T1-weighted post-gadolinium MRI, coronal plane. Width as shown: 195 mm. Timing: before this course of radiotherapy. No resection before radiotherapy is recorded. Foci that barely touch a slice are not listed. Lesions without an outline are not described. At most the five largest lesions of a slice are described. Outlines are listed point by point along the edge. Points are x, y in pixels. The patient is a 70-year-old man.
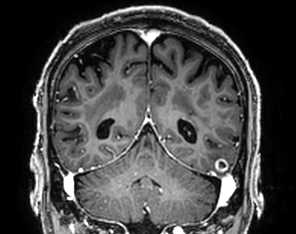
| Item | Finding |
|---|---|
| Lesion 1 | enhancing lesion in the left temporal lobe, 12 × 11 mm, necrotic center; outline 219,157 223,157 228,161 230,166 229,171 225,173 218,173 215,171 213,163 215,159 |